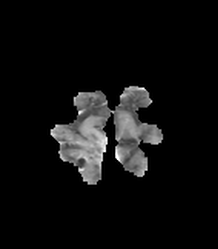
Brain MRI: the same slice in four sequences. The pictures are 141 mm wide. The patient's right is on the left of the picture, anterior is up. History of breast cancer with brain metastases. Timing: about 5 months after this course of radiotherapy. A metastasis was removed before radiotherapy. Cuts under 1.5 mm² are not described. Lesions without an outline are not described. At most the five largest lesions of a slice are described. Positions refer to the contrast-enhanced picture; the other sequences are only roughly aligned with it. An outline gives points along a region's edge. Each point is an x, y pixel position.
Contrast-enhanced T1-weighted image.
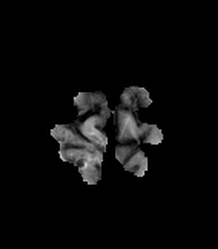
T2 FLAIR image.
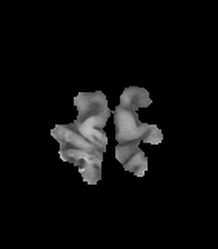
Unenhanced T1-weighted image.
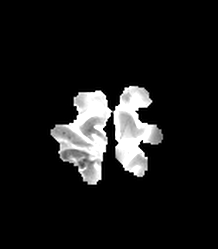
T2-weighted image.
- There is a faint lesion in the right frontoparietal region, measuring 13 × 10 mm. Location in the picture: outline 78,154 87,154 89,157 89,166 86,171 80,171 78,166 72,160 74,155.